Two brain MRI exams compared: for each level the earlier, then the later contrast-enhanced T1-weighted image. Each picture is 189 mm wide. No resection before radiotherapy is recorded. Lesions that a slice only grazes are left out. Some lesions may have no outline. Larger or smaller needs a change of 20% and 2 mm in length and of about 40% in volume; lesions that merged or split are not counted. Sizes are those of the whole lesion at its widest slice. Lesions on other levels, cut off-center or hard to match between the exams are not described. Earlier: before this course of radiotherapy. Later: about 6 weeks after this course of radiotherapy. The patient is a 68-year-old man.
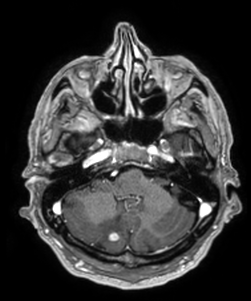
Level 1, earlier: lesion in the right cerebellar hemisphere, 10 mm.
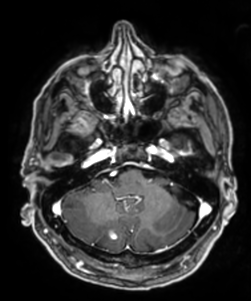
Level 1, later: the lesion in the right cerebellar hemisphere measures 12 mm, previously 10 mm (volume 0.33 to 0.33 mL).
Findings: Outlined metastases on the whole exam: one earlier, one now. Their volume is 0.33 mL, previously 0.33 mL.